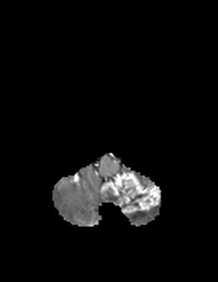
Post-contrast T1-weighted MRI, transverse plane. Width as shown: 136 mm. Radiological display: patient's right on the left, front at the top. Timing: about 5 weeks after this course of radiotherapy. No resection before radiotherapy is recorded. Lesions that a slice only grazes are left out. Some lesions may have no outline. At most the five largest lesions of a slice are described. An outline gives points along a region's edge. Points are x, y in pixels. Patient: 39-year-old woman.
An enhancing lesion, 40 × 27 mm, lies in the left cerebellar hemisphere. It is partly non-enhancing, probably from necrosis. Position: outline 117,172 133,172 144,186 153,182 161,190 161,204 149,211 123,214 118,206 107,203 99,188.